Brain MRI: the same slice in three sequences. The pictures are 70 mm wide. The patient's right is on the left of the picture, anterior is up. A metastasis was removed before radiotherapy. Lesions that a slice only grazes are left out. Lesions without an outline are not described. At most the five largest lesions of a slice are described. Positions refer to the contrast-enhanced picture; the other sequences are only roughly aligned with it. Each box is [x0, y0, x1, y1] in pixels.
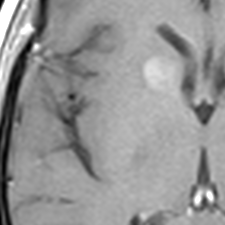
Contrast-enhanced T1-weighted image.
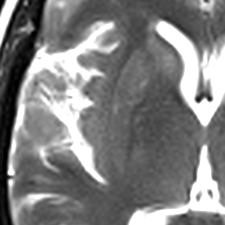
T2-weighted image.
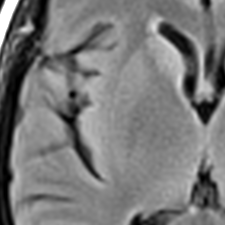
FLAIR image.
- There is a lesion in the right cerebral hemisphere, measuring 14 × 11 mm. It barely stands out from the surrounding brain here. Bright T2/FLAIR signal (edema or treatment change) of 15 × 7 mm is outlined beside it. Location in the picture: box [139, 56, 178, 95].